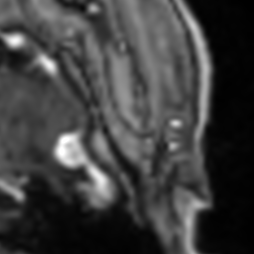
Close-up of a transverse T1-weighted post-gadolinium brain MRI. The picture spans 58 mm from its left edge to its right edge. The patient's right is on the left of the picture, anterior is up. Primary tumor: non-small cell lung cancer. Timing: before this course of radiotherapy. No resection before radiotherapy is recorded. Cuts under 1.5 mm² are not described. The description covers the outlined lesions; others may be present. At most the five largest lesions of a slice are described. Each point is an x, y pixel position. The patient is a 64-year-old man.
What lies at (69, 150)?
There is an enhancing lesion in the left temporal lobe, measuring 8 × 8 mm.
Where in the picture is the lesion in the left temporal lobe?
(69, 150).
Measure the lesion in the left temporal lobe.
About 8 × 8 mm.